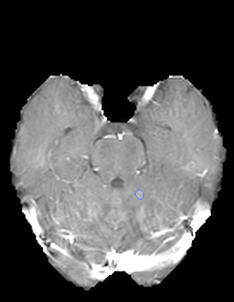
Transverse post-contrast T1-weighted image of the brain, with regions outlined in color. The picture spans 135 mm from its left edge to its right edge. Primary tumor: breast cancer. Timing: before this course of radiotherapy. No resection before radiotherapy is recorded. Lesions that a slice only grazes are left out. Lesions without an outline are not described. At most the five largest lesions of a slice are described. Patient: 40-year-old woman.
Blue: tumor.
{"lesion 1": "lesion in the left posterior fossa, 6 × 4 mm, faint"}